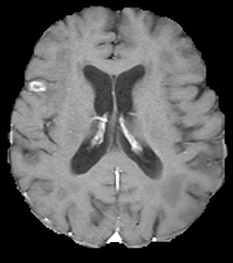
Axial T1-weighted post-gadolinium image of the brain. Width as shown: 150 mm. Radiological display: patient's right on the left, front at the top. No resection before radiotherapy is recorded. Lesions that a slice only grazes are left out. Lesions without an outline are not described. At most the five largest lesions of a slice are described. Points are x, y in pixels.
A metastatic lesion in the right frontal lobe measures 12 × 8 mm. Position: (33, 86).